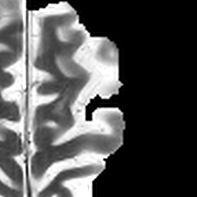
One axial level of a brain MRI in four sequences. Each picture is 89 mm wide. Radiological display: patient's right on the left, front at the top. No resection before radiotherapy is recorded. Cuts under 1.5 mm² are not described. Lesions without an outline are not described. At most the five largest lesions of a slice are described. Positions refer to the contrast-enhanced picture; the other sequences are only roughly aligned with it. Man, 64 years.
T2-weighted image.
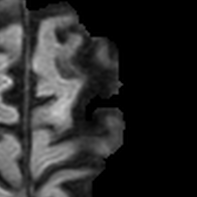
T2 FLAIR image.
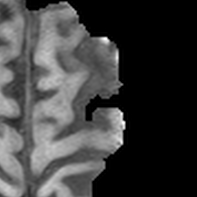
Pre-contrast T1-weighted image.
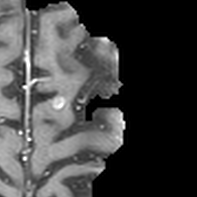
Post-contrast T1-weighted image.
An enhancing metastasis, 8 × 7 mm, lies in the left frontal lobe. Edema of 10 × 6 mm is outlined next to it on this slice.